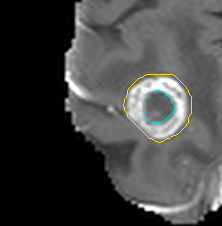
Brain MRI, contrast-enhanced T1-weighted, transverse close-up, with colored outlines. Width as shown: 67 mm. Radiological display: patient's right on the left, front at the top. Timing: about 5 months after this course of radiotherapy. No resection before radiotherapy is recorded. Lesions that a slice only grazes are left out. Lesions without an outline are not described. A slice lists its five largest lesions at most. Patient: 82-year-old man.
Yellow: tumor; cyan: necrotic core.
- A metastasis, 21 × 20 mm, lies in the right frontoparietal region. It has a non-enhancing center.